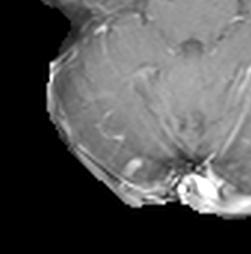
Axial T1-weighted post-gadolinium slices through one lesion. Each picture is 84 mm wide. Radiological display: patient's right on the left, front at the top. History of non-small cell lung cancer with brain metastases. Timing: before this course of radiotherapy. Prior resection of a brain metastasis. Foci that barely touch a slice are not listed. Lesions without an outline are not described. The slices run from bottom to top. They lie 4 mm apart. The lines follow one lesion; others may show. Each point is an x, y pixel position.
Slice 1: the lesion has no outline here.
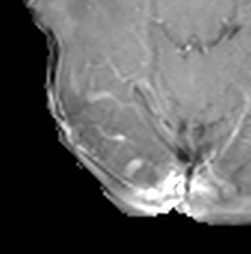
Slice 2: 3 mm, (140, 190).
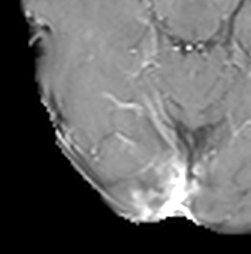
Slice 3: 19 × 15 mm, with a non-enhancing core, (153, 181).
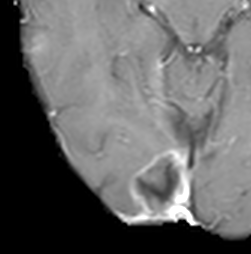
Slice 4: 26 × 18 mm, with a non-enhancing core, (156, 188).
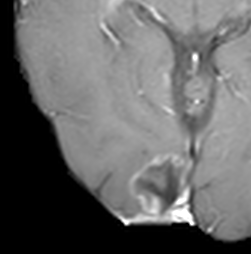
Slice 5: 25 × 20 mm, with a non-enhancing core, (160, 186).
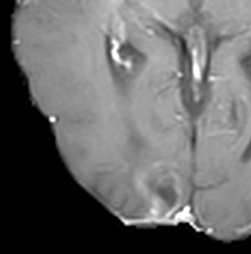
Slice 6: 21 × 19 mm, with a non-enhancing core, (159, 182).
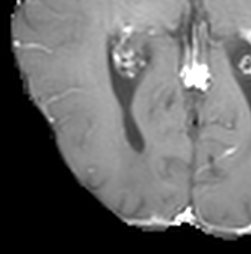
Slice 7: the lesion has no outline here.
There is enhancing tissue at the site of surgery in the right occipital lobe. Overall size: 26 × 18 mm axially, 19 mm craniocaudally; volume 4.5 mL.